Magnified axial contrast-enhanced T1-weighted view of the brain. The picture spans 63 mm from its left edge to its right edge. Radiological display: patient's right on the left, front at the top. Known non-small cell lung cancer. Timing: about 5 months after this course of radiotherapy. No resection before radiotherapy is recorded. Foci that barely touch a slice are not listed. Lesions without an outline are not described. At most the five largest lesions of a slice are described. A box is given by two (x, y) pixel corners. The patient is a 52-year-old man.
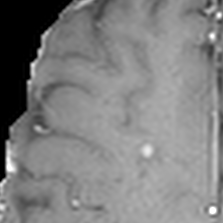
There is a poorly enhancing lesion in the right frontal lobe, measuring 6 × 6 mm. Position: box (136, 141)-(154, 160).